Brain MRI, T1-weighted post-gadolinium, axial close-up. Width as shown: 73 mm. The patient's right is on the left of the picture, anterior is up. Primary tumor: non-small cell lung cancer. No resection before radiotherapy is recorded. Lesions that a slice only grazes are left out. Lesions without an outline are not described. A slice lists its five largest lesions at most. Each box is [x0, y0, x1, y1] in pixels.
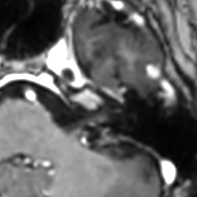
An enhancing lesion at the surface of the left temporal region measures 9 × 6 mm. Position: box [145, 64, 164, 83].